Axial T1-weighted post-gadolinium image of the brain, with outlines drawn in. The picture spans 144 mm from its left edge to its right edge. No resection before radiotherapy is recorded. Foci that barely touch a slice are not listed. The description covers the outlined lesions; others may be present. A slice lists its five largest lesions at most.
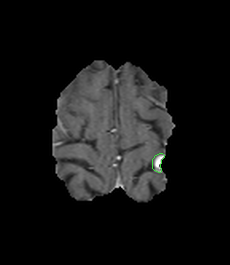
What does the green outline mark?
There is an enhancing metastasis in the left frontoparietal region, measuring 12 × 7 mm.